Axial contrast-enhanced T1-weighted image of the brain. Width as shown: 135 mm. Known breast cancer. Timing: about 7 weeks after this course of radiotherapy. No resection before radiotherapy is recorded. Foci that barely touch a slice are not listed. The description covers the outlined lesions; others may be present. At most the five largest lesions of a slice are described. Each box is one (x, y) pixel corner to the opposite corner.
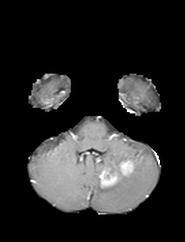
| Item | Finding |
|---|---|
| Lesion 1 | enhancing mass in the left cerebellar hemisphere, 32 × 18 mm, small non-enhancing parts; box (98, 158) to (136, 189) |